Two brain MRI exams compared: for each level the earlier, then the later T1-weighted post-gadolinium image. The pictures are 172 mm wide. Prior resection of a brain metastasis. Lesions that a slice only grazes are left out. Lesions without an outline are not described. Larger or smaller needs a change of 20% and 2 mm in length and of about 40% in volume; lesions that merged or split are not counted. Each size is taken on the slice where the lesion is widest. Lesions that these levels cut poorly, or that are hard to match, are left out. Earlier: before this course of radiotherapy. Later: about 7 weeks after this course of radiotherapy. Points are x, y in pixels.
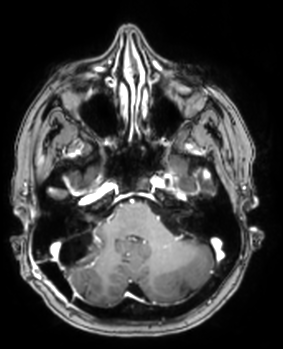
Level 1, earlier: enhancing tissue at the site of surgery over the right cerebellar hemisphere, 31 mm, parts at (92, 263) and (97, 240).
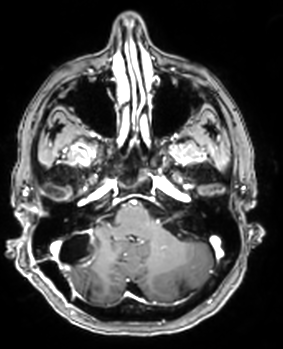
Level 1, later: the enhancing tissue at the operated site over the right cerebellar hemisphere has a volume of 0.63 mL, previously 1.1 mL, parts at (66, 266) and (87, 263).
Outlined metastases on the whole exam apart from tissue at the site of surgery: none earlier, none now. Their total volume went from 0 to 0 mL.